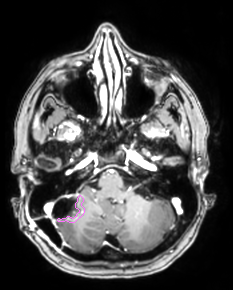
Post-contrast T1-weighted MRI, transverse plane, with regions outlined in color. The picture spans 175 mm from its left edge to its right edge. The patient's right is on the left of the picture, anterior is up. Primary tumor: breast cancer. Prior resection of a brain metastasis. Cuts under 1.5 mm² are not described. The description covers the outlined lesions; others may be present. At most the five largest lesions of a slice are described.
Magenta: tumor.
{"lesion 1": "outlined tissue at the site of surgery over the right cerebellar hemisphere, 25 mm long and up to 4 mm thick, faint"}